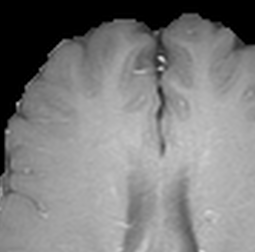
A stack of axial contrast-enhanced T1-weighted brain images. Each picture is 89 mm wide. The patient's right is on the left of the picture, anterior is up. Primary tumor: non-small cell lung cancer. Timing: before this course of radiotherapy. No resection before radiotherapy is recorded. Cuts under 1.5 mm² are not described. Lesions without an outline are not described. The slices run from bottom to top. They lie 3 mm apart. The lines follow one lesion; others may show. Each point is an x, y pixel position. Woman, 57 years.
Slice 1: the lesion has no outline here.
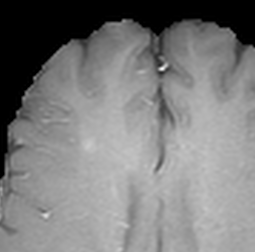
Slice 2: 5 × 5 mm, faint, (88, 146).
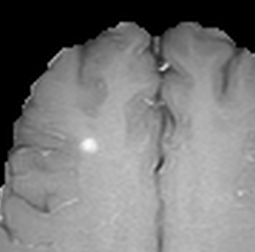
Slice 3: 7 × 7 mm, (88, 146).
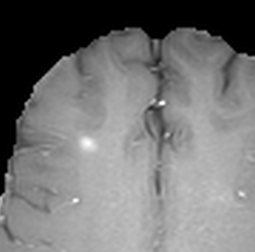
Slice 4: 9 × 7 mm, (87, 145).
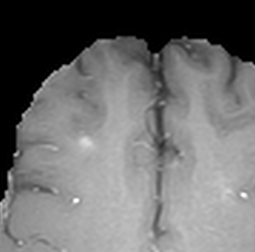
Slice 5: 7 × 6 mm, faint, (86, 144).
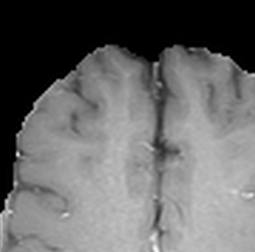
Slice 6: the lesion has no outline here.
The images show an enhancing nodule in the right frontal lobe. It measures 9 × 7 mm in the axial plane and 13 mm in total height, with a volume of 0.37 mL.